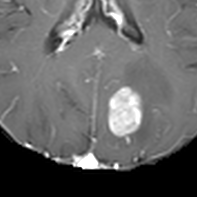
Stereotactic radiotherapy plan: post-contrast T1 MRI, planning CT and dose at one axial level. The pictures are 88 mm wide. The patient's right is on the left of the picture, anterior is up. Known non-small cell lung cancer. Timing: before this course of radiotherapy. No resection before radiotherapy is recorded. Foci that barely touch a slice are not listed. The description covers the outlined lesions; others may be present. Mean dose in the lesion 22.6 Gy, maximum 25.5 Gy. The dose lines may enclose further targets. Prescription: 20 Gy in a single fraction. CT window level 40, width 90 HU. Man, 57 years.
In the left parieto-occipital region there is an enhancing lesion, 26 × 18 mm.
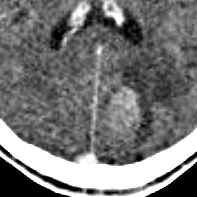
Planning CT at the same level.
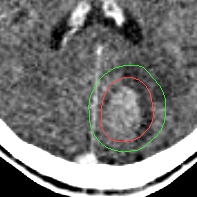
CT with isodose lines: the red line is the prescription dose and the green line half of it.
- The prescription line encloses all or nearly all of the lesion on this slice.
- The prescription dose covers 84% of the lesion's volume.
- The half-dose line encloses 39 × 35 mm on this slice.